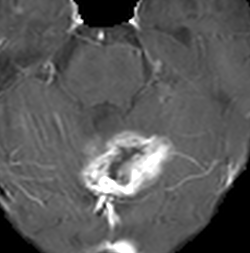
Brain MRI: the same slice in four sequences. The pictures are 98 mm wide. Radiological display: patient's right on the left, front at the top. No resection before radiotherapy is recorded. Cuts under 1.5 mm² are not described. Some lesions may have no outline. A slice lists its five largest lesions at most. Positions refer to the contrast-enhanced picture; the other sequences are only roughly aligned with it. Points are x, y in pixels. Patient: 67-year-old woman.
Contrast-enhanced T1-weighted image.
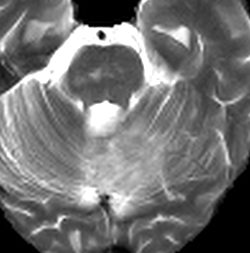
T2-weighted image.
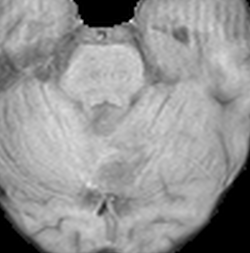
Pre-contrast T1-weighted image.
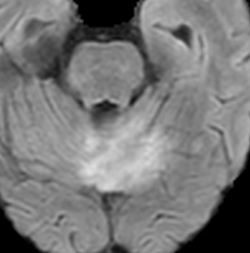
FLAIR image.
- On both sides of the midline there is an enhancing metastasis, 40 × 26 mm. A necrotic, non-enhancing core lies within it. Edema of 40 × 15 mm is outlined next to it on this slice. Position: (126, 163).